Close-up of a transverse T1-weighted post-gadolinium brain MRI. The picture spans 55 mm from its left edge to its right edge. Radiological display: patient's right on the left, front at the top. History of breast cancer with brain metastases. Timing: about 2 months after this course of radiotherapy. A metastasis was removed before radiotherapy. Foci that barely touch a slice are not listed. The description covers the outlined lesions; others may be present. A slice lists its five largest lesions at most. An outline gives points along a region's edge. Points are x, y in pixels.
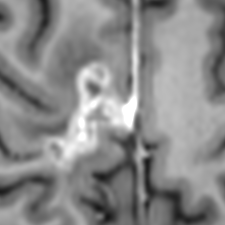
{"lesion 1": "enhancing tissue at the operated site over the right frontoparietal region, 31 × 21 mm, non-enhancing center; outline 92,59 105,61 115,71 118,90 133,104 133,123 112,136 99,153 81,159 71,177 62,178 40,161 35,139 57,132 71,118 76,77"}